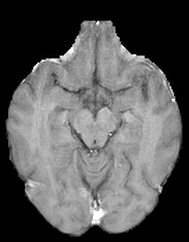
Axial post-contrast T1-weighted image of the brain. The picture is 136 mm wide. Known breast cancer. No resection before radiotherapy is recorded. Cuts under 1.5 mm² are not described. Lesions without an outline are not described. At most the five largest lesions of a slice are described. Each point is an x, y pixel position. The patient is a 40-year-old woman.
Findings: There is a lesion near the tentorium on the right, measuring 9 × 7 mm. It barely stands out from the surrounding brain here. In the picture: (83, 191).
Impression: Faint lesion near the tentorium on the right.